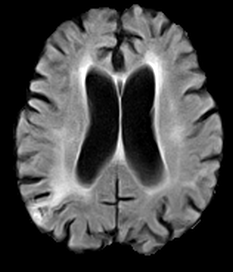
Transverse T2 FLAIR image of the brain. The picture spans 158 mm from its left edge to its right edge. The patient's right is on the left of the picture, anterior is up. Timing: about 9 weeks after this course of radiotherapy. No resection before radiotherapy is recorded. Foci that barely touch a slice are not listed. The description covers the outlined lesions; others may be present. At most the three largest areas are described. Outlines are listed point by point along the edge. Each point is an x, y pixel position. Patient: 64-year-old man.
Findings: Bright signal of 28 × 16 mm, edema or treatment change, lies around a 19 × 14 mm lesion in the right parieto-occipital region. Extent of the bright signal: outline (56, 177) (66, 177) (70, 179) (72, 181) (72, 191) (59, 205) (55, 207) (40, 207) (40, 202) (48, 201) (55, 193) (51, 183).
Impression: Perilesional edema or treatment change.